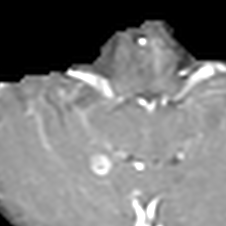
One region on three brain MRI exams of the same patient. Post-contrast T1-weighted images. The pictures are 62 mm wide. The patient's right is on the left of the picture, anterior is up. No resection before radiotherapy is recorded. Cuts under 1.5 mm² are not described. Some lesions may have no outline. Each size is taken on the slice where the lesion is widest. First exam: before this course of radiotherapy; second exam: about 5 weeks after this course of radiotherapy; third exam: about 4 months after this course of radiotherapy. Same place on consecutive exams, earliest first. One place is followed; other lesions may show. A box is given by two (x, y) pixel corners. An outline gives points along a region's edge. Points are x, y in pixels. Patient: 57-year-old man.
First exam: 8 × 6 mm, 0.20 mL, outline (93, 151) (101, 151) (111, 159) (112, 171) (107, 177) (98, 177) (86, 165) (87, 155).
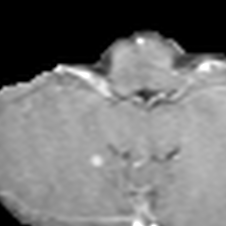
Second exam: 5 × 4 mm, 0.12 mL, box (89, 155)-(104, 166).
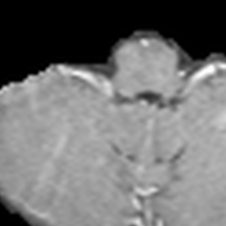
Third exam: 3 mm, 0.03 mL, faint, box (95, 157)-(103, 165).
A metastasis in the right cerebellar hemisphere is followed. On the second exam, it decreased from 8 to 5 mm (volume 0.20 to 0.12 mL). On the third exam, it has shrunk from 5 to 3 mm (volume 0.12 to 0.03 mL).